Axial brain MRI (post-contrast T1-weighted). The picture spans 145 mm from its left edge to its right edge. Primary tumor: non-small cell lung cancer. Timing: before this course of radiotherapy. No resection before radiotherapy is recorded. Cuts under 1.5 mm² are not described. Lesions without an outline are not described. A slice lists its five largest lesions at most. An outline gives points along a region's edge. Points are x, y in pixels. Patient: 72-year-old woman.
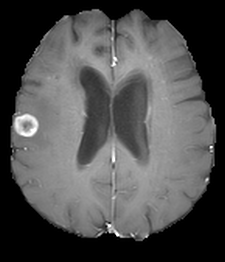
{"lesion 1": "metastatic lesion in the right frontoparietal region, 18 × 16 mm, necrotic center; outline 22,113 30,113 39,120 39,131 33,137 17,135 12,130 12,120"}